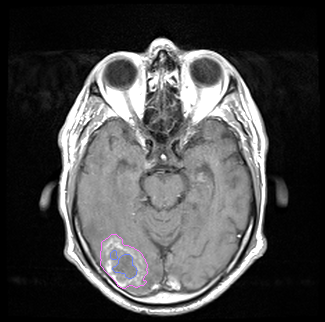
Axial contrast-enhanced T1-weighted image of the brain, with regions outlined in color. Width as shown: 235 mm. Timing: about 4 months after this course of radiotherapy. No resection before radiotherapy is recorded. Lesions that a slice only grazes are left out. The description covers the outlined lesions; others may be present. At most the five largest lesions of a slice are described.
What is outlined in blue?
The necrotic core, 17 × 17 mm.
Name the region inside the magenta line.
In the right cerebral hemisphere there is an enhancing metastasis, 43 × 28 mm. It is partly non-enhancing, probably from necrosis.